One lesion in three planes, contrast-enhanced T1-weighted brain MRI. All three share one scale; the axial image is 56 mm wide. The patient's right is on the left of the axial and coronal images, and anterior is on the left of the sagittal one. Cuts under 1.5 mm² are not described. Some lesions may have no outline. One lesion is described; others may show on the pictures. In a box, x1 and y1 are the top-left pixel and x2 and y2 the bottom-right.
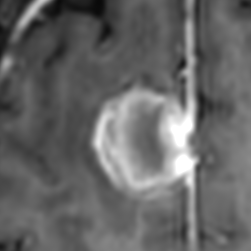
Axial: 27 × 23 mm, box x1=88 y1=83 x2=191 y2=200.
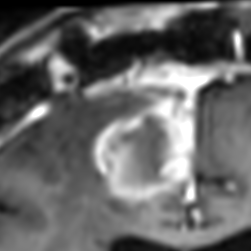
Coronal: 26 × 23 mm, box x1=92 y1=92 x2=191 y2=204.
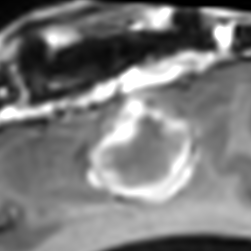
Sagittal: 28 × 26 mm, box x1=87 y1=92 x2=207 y2=204.
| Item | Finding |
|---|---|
| Lesion | enhancing metastasis in the right frontal lobe |
| Size | 27 × 23 mm axial, 26 mm high, 6.7 mL |
| Necrotic core | 16% |